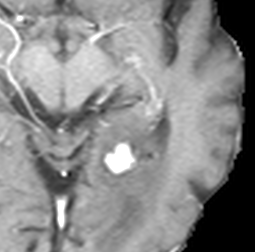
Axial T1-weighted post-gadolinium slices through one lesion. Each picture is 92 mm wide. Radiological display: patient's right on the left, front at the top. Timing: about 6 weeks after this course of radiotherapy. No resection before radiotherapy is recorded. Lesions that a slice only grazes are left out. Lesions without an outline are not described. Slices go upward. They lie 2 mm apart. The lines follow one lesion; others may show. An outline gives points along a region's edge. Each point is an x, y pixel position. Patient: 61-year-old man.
Slice 1: the lesion has no outline here.
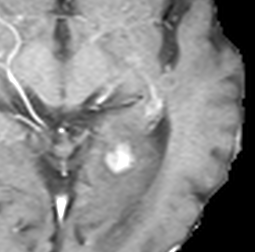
Slice 2: 8 × 6 mm, faint, outline 172,71 179,75 178,85 174,88 160,87 160,76.
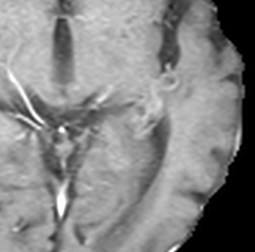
Slice 3: 8 × 5 mm, faint, outline 165,74 175,76 178,82 176,87 162,88 158,86 158,81.
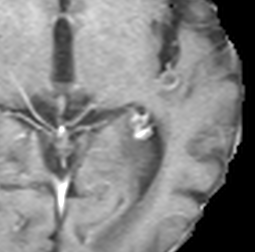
Slice 4: 9 × 7 mm, with a necrotic core, outline 171,71 181,74 181,87 173,90 160,87 158,79.
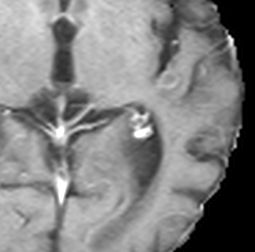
Slice 5: 7 × 5 mm, faint, outline 169,73 176,75 176,83 174,85 161,85 160,79.
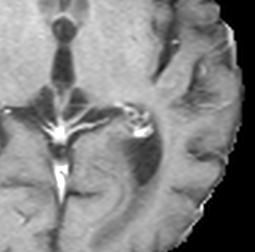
Slice 6: 8 × 6 mm, faint, outline 169,72 180,78 176,90 158,86 162,77.
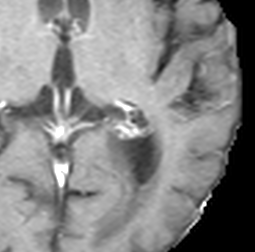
Slice 7: the lesion has no outline here.
There is a metastatic lesion in the left temporo-insular region. It measures 9 × 7 mm in the axial plane and 10 mm in total height, with a volume of 0.29 mL. About 9% of the lesion is necrotic.